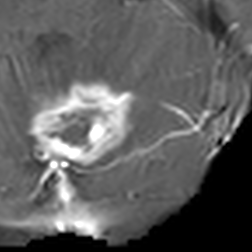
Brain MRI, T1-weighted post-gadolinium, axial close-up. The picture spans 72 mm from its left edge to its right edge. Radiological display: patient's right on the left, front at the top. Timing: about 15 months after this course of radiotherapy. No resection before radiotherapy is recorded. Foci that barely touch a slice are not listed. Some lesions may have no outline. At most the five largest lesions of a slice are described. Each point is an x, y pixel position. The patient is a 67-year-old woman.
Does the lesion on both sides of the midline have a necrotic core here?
Yes, a necrotic core is outlined in it.
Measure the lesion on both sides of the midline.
About 32 × 24 mm.